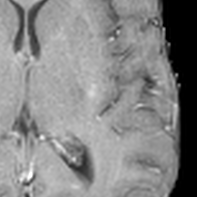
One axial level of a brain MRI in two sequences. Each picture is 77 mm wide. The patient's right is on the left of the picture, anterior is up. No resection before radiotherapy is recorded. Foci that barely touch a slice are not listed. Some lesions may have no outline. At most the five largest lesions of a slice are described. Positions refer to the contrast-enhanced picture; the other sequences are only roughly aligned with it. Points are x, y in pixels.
Contrast-enhanced T1-weighted image.
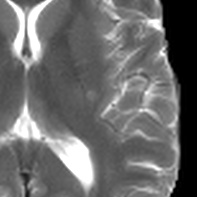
T2-weighted image.
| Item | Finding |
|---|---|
| Lesion 1 | lesion in the left deep gray matter, 6 × 5 mm, faint; (93, 90) |